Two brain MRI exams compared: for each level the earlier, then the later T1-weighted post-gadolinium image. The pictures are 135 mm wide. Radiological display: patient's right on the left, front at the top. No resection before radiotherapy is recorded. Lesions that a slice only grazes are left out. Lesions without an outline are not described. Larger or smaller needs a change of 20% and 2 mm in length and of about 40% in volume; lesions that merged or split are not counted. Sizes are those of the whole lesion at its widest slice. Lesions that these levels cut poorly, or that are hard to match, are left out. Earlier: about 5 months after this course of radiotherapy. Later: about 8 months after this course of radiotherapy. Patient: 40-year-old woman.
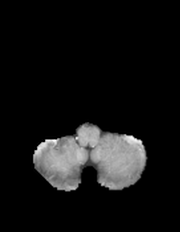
Level 1, earlier: no lesion outlined.
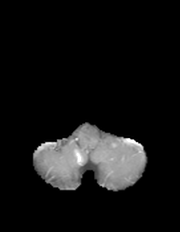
Level 1, later: the lesion in the right medial cerebellum is new, measuring 14 mm.
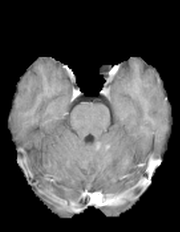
Level 2, earlier: lesion in the left cerebellar hemisphere, 6 mm, faint.
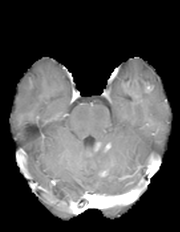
Level 2, later: the lesion in the left temporal lobe is new, measuring 10 mm; the lesion in the left cerebellar hemisphere increased from 6 to 9 mm.
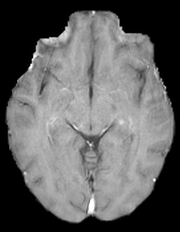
Level 3, earlier: lesion in the left cerebral hemisphere, 6 mm, faint.
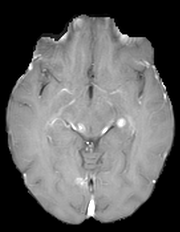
Level 3, later: the lesion in the left cerebral hemisphere has grown from 6 to 9 mm (volume 0.12 to 0.30 mL); the lesion on the right was not there before and measures 8 mm.
Among the lesions described: two larger and three new.